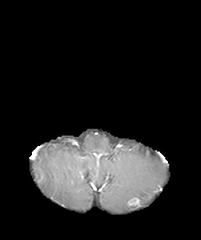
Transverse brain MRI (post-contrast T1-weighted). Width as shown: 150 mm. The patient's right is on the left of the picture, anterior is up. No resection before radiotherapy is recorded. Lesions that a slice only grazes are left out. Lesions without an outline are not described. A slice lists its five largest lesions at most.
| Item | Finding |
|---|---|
| Lesion 1 | enhancing metastasis in the left cerebellar hemisphere, 10 × 9 mm |